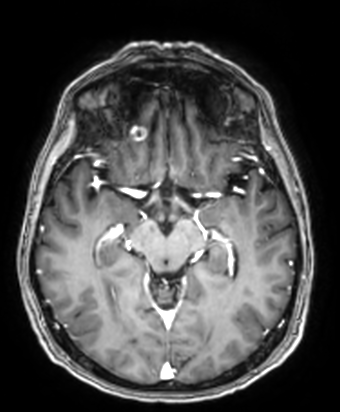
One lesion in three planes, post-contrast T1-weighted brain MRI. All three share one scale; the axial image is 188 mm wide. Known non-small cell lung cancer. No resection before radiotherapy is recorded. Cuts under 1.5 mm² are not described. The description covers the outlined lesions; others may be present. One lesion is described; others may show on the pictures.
Axial: 11 × 11 mm.
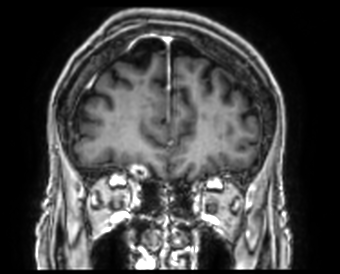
Coronal: 12 × 8 mm.
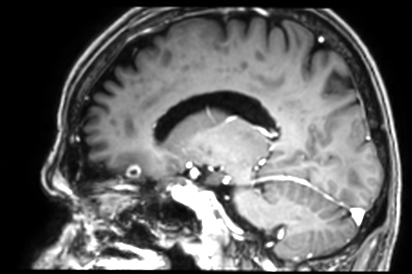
Sagittal: 10 × 9 mm.
There is an enhancing lesion in the right frontal lobe. Overall size: 11 × 11 mm axially, 8 mm craniocaudally; volume 0.46 mL. The non-enhancing core makes up 6% of its volume.